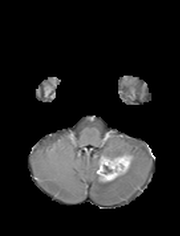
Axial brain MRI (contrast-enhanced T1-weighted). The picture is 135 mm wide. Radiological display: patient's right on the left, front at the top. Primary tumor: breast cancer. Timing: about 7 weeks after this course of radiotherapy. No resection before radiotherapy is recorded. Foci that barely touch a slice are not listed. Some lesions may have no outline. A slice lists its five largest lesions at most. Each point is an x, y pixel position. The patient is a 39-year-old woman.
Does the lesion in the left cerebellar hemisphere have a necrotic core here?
Yes, a necrotic core is outlined in it.
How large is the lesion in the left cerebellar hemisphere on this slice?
About 32 × 22 mm.
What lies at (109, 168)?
An enhancing lesion in the left cerebellar hemisphere measures 32 × 22 mm. It is partly non-enhancing, probably from necrosis.